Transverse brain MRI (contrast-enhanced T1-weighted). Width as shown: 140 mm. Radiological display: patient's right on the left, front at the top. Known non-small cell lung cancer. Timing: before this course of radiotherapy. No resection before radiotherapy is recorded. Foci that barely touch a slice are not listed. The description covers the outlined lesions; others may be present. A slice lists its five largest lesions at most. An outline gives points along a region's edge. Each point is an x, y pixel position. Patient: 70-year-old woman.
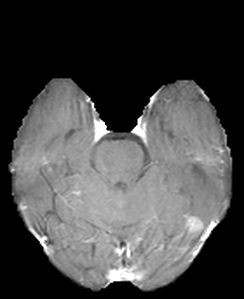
An enhancing metastasis, 15 × 11 mm, lies near the tentorium on the left. Position: outline (184, 215) (194, 215) (202, 220) (203, 232) (200, 236) (193, 236) (186, 230).